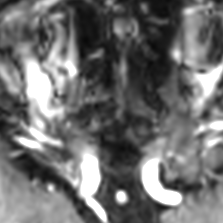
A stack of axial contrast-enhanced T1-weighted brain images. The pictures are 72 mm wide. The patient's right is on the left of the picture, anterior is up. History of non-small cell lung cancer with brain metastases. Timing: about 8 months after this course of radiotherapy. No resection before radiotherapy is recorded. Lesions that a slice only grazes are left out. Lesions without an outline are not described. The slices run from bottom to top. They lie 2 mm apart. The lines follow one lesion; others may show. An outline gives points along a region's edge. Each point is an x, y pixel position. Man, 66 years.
Slice 1: the lesion has no outline here.
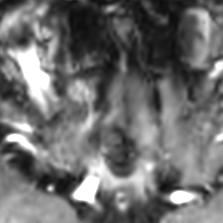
Slice 2: 9 × 7 mm, outline 78,79 84,79 93,91 84,104 74,104 70,100 70,89.
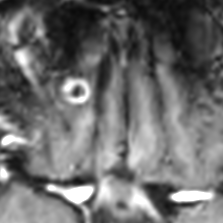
Slice 3: 11 × 10 mm, with a necrotic core, outline 68,75 84,79 95,89 81,108 71,104 60,91.
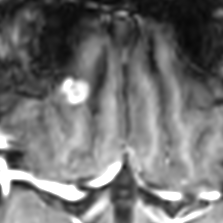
Slice 4: 12 × 10 mm, outline 65,76 78,76 88,82 92,88 90,99 78,107 65,101 57,92 58,83.
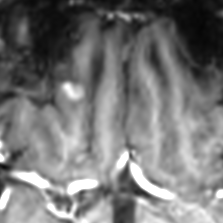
Slice 5: 9 × 7 mm, outline 62,79 85,83 86,91 82,100 71,101 61,91.
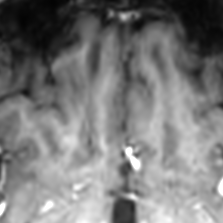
Slice 6: the lesion has no outline here.
There is a metastasis in the right frontal lobe. It measures 12 × 10 mm in the axial plane and 8 mm in total height, with a volume of 0.46 mL. The non-enhancing core makes up 6% of its volume.